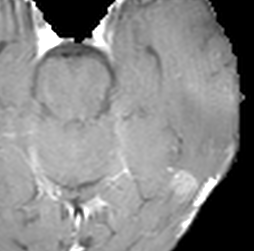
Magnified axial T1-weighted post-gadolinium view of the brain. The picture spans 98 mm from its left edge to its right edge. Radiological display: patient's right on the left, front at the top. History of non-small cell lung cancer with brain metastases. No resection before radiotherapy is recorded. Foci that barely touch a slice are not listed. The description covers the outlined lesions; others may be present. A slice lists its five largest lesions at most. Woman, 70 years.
Near the tentorium on the left there is a metastasis, 15 × 12 mm.